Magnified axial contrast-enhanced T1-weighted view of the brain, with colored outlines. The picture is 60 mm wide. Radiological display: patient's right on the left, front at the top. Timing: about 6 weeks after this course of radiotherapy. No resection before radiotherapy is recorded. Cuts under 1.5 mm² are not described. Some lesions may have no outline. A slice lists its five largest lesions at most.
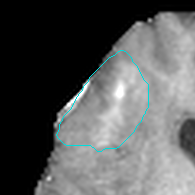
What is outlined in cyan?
There is a lesion in the right frontal lobe, measuring 34 × 21 mm. It is faint on this slice.